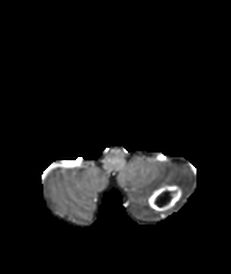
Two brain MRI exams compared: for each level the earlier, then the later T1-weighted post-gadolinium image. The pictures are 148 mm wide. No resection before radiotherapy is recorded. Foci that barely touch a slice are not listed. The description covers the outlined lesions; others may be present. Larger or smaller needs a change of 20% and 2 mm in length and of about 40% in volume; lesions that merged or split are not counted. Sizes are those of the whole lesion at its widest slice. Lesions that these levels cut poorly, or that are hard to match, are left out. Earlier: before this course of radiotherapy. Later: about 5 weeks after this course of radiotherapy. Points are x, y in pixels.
Level 1, earlier: lesion in the left cerebellar hemisphere, 24 mm, (166, 196).
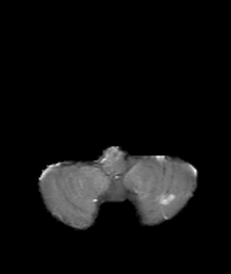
Level 1, later: the lesion in the left cerebellar hemisphere decreased from 24 to 13 mm, (165, 198).
- Outlined metastases on the whole exam: one earlier, one now.
- Their volume is 0.90 mL, previously 4.5 mL.
- Among the lesions described: one smaller.